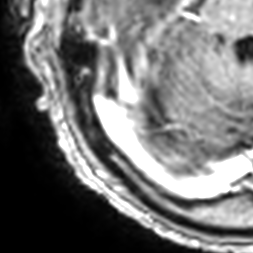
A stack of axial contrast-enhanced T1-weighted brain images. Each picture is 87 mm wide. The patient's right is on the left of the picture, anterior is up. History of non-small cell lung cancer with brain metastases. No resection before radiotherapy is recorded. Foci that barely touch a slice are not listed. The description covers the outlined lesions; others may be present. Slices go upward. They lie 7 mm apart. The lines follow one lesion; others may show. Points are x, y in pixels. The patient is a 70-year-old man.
Slice 1: the lesion has no outline here.
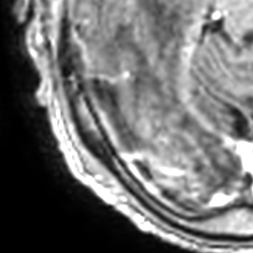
Slice 2: 35 × 19 mm, (165, 167).
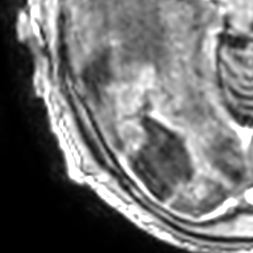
Slice 3: 51 × 30 mm, with a necrotic core, (166, 156).
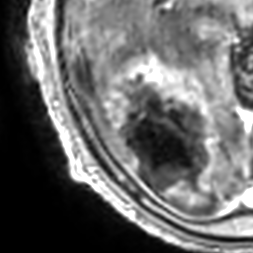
Slice 4: 55 × 36 mm, with a necrotic core, (164, 131).
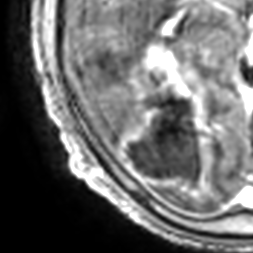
Slice 5: 58 × 37 mm, with a necrotic core, (170, 146).
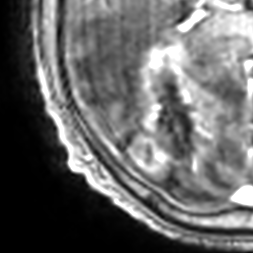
Slice 6: 52 × 30 mm, with a necrotic core, (178, 130).
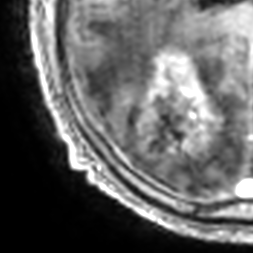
Slice 7: 43 × 30 mm, with a necrotic core, (177, 119).
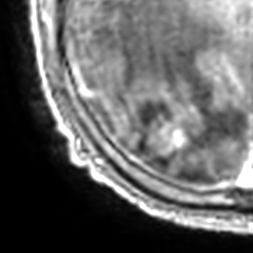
Slice 8: 22 × 19 mm, (168, 135).
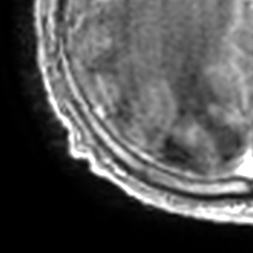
Slice 9: the lesion has no outline here.
- The images show a ring-enhancing metastasis in the right cerebral hemisphere.
- Overall size: 58 × 37 mm axially, 50 mm craniocaudally; volume 43 mL.
- The non-enhancing core makes up 39% of its volume.